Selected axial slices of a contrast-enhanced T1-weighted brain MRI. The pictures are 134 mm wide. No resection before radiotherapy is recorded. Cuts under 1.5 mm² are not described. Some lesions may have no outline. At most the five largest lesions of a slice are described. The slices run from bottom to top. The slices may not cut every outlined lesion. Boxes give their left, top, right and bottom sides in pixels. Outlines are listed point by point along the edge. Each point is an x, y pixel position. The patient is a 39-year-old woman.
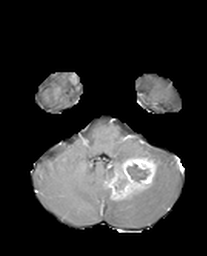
Slice 1: Enhancing metastasis in the left cerebellar hemisphere, 40 × 26 mm, (134, 175).
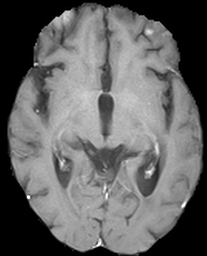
Slice 2: Enhancing nodule at the surface of the left frontal lobe, 6 × 5 mm, (147, 31).
Findings: Two metastases are outlined on this exam, with a total volume of 16 mL. The largest by volume, 40 × 26 mm, is in the left cerebellar hemisphere. One lies above the tentorium and one below it.
Impression: Multiple brain metastases.